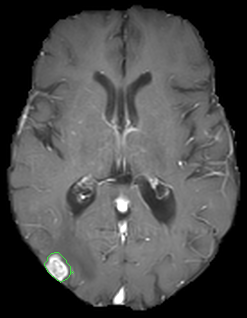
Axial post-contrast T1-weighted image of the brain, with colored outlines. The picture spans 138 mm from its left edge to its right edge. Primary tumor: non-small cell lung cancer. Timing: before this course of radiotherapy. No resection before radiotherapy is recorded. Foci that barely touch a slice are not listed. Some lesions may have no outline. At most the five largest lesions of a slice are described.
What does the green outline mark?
A metastatic lesion, 16 × 14 mm, lies in the right parieto-occipital region.